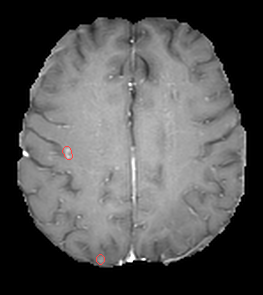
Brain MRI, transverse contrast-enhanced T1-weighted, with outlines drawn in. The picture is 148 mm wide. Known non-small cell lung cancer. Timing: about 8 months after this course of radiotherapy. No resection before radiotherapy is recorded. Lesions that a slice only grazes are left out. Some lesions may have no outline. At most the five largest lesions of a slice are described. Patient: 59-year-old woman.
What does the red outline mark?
In the right frontoparietal region there is a faint lesion, 7 × 5 mm. A faint lesion at the surface of the right parieto-occipital region measures 5 × 4 mm.